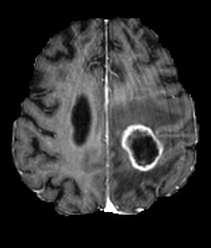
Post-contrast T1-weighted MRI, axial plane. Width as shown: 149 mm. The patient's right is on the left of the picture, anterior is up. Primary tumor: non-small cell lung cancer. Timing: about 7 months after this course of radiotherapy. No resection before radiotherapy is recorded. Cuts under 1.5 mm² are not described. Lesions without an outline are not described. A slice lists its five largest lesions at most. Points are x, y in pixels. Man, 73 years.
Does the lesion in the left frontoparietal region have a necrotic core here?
Yes, a necrotic core is outlined in it.
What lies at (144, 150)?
In the left frontoparietal region there is a ring-enhancing lesion, 36 × 29 mm. It is ring-enhancing with central necrosis.